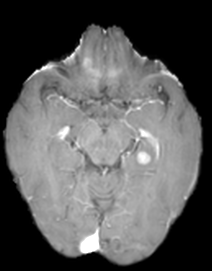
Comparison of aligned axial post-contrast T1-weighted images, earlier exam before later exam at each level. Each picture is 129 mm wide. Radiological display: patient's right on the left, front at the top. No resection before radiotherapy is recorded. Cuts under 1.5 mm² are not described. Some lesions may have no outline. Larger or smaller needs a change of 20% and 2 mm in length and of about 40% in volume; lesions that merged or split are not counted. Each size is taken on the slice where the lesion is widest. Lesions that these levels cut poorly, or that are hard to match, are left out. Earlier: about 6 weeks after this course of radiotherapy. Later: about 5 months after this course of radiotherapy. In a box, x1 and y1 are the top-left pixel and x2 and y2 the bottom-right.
Level 1, earlier: lesion in the left cerebral hemisphere, 10 mm, box x1=135 y1=152 x2=152 y2=165.
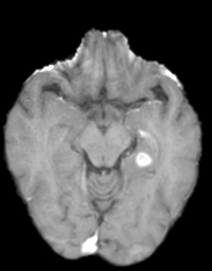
Level 1, later: the lesion in the left cerebral hemisphere is larger: 14 mm, previously 10 mm, box x1=134 y1=152 x2=152 y2=169.
{"changes": "one larger"}